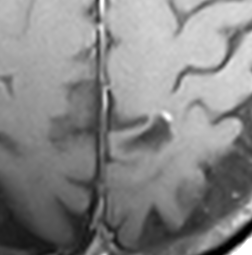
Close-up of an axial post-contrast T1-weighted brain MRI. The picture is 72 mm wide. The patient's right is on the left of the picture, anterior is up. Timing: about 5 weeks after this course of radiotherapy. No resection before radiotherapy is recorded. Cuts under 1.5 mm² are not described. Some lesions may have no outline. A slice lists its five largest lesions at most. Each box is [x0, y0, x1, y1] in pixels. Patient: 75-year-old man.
In the left frontoparietal region there is an enhancing lesion, 4 mm. Position: box [163, 111, 173, 121].